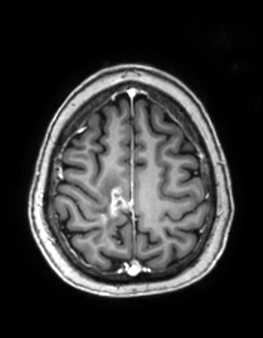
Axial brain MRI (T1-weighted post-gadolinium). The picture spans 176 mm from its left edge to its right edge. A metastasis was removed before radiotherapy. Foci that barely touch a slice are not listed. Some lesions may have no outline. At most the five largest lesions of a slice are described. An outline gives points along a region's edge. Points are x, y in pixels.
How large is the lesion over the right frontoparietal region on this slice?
About 30 × 22 mm.
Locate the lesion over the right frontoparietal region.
Outline (115, 185) (122, 188) (123, 196) (128, 198) (131, 206) (120, 218) (113, 221) (109, 228) (104, 228) (97, 222) (95, 214) (98, 212) (106, 213) (109, 210) (110, 193).
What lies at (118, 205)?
Enhancing tissue at the site of surgery, 30 × 22 mm, lies over the right frontoparietal region. Its center does not enhance.